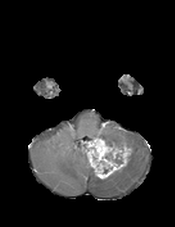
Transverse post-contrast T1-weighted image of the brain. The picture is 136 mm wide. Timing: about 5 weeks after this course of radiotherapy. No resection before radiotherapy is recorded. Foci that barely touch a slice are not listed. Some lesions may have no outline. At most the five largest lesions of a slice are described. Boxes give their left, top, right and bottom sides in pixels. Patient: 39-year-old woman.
A metastasis in the left cerebellar hemisphere measures 42 × 32 mm. A small part of it does not enhance. In the picture: box left=80, top=137, right=133, bottom=179.